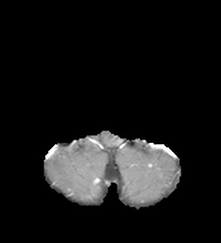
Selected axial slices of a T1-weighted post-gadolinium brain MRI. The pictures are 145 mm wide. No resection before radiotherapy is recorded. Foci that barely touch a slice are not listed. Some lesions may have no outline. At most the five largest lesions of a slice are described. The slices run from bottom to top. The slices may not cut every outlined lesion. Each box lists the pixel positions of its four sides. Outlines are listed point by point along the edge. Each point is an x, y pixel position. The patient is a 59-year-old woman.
Slice 1: Enhancing nodule in the right medial cerebellum, 6 × 5 mm, box left=93, top=178, right=100, bottom=186.
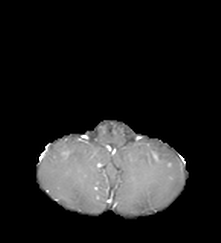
Slice 2: Lesion in the right cerebellar hemisphere, 7 × 5 mm, box left=61, top=149, right=70, bottom=158.
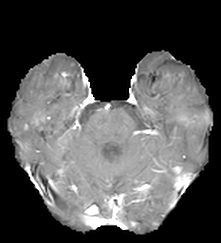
Slice 3: Metastasis near the tentorium on the right, 7 × 5 mm, box left=70, top=183, right=78, bottom=193.
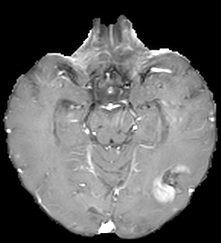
Slice 4: Poorly enhancing lesion in the left cerebral hemisphere, 24 × 7 mm, outline (169, 165) (172, 165) (173, 168) (171, 170) (168, 171) (159, 179) (158, 183) (157, 184) (157, 189) (158, 190) (157, 193) (157, 196) (153, 196) (152, 194) (152, 183) (153, 182) (154, 178) (163, 169) (164, 169).
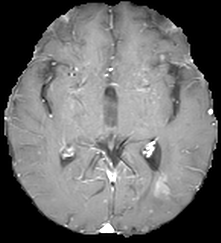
Slice 5: Lesion at the surface of the left occipital region, 5 × 5 mm, box left=141, top=225, right=148, bottom=233; enhancing lesion in the left cerebral hemisphere, 15 × 5 mm, outline (161, 174) (165, 174) (166, 178) (160, 185) (157, 191) (157, 194) (154, 195) (153, 188) (155, 182); enhancing metastasis in the left frontal lobe, 4 mm, box left=160, top=54, right=164, bottom=59.
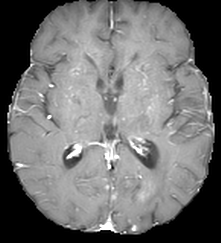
Slice 6: Enhancing metastasis at the surface of the left occipital region, 5 × 5 mm, box left=131, top=224, right=138, bottom=232.
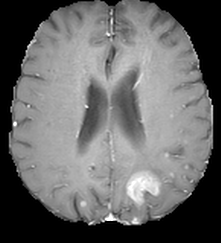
Slice 7: Enhancing metastasis in the right parieto-occipital region, 5 × 4 mm, box left=80, top=201, right=87, bottom=207; faint lesion in the right parietal lobe, 5 mm, box left=88, top=163, right=94, bottom=169.
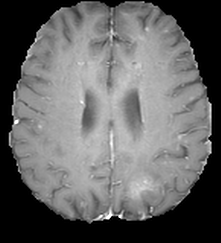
Slice 8: Lesion in the right parieto-occipital region, 8 × 6 mm, box left=79, top=200, right=90, bottom=209.
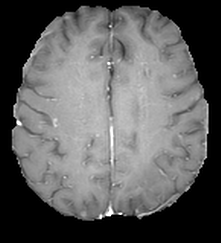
Slice 9: Lesion in the right frontoparietal region, 8 × 5 mm, box left=51, top=117, right=59, bottom=128; poorly enhancing lesion at the surface of the right parieto-occipital region, 5 × 5 mm, box left=80, top=210, right=87, bottom=218.
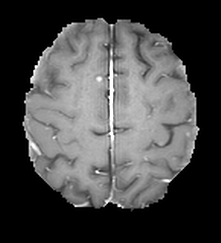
Slice 10: Enhancing lesion in the right frontal lobe, 5 mm, box left=96, top=76, right=102, bottom=82.
The exam shows 12 outlined metastases, 2.2 mL in all. The largest by volume lies in the left cerebral hemisphere and measures 24 × 7 mm.